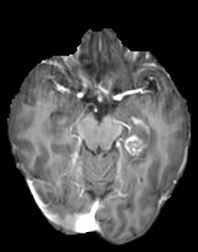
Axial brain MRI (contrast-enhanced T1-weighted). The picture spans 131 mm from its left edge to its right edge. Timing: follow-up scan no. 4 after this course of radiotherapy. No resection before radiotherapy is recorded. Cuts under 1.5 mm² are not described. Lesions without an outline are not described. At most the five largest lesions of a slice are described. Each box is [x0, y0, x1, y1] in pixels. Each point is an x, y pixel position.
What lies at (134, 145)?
A metastasis, 16 × 15 mm, lies in the left cerebral hemisphere. A necrotic, non-enhancing core lies within it.
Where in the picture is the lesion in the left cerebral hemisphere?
Box [124, 133, 146, 156].
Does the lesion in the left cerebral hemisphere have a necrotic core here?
Yes, a necrotic core is outlined in it.